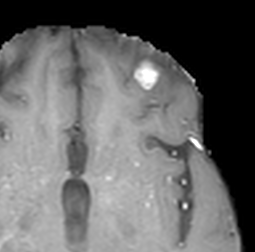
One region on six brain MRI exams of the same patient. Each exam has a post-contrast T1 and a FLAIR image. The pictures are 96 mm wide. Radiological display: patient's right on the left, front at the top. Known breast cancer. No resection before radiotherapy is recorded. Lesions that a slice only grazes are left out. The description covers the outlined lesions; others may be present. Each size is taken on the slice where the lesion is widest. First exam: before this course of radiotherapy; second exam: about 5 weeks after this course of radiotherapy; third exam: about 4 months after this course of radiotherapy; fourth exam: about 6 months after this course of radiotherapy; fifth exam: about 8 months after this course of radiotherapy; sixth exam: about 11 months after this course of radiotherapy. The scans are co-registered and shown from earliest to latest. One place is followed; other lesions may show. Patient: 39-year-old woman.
First exam: 13 × 11 mm, 0.86 mL.
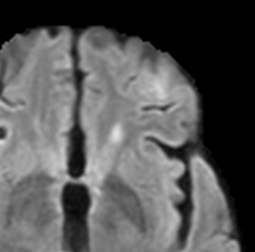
First exam, FLAIR: edema 10 × 8 mm at this level, 3.2 mL in all.
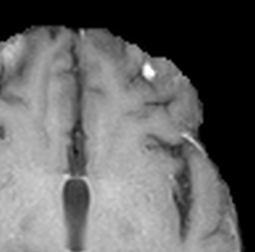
Second exam: 7 × 5 mm, 0.21 mL.
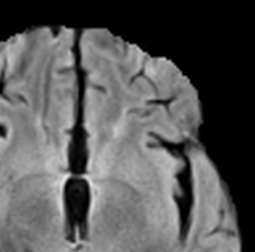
Second exam, FLAIR: no edema outlined at this level.
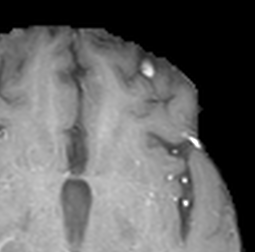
Third exam: 8 × 6 mm, 0.22 mL.
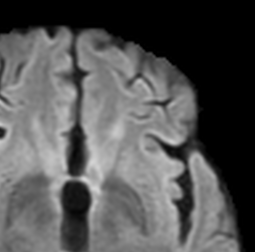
Third exam, FLAIR: no edema outlined at this level.
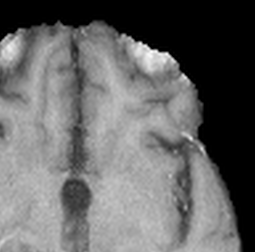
Fourth exam: 9 × 5 mm, 0.18 mL.
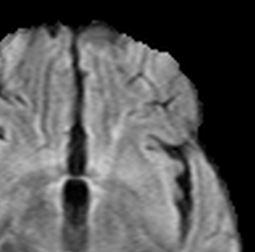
Fourth exam, FLAIR: no edema outlined at this level.
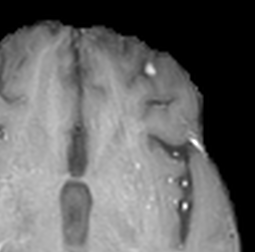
Fifth exam: 7 × 4 mm, 0.12 mL.
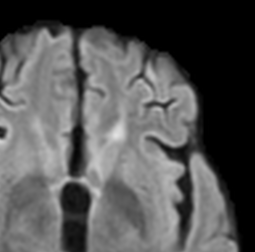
Fifth exam, FLAIR: no edema outlined at this level.
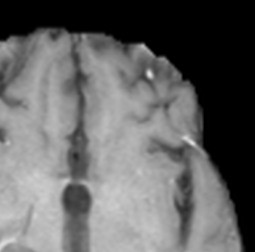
Sixth exam: 6 × 4 mm, 0.10 mL.
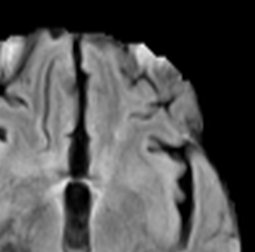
Sixth exam, FLAIR: no edema outlined at this level.
- A lesion in the left frontal lobe is followed.
- On the second exam, it is smaller: 7 mm, previously 13 mm.
- On the third exam, it is about the same size (7 and 8 mm).
- On the fourth exam, it measures 9 mm, previously 8 mm (volume 0.22 to 0.18 mL).
- On the fifth exam, it measures 7 mm against 9 mm before (volume 0.18 to 0.12 mL).
- On the sixth exam, it measures 6 mm against 7 mm before (volume 0.12 to 0.10 mL).
- Over the same time the edema decreased from 3.2 to 0 mL.